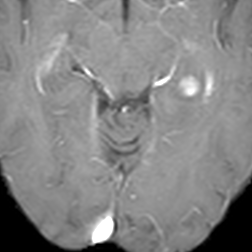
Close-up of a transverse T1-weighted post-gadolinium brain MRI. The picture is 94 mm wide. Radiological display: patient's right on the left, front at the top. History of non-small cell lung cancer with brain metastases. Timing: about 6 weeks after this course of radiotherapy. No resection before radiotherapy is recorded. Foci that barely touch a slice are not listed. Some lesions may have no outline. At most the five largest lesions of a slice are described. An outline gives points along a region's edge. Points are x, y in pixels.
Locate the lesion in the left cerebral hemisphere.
Outline (188, 74) (198, 79) (200, 90) (193, 96) (183, 96) (179, 93) (179, 80).
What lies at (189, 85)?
In the left cerebral hemisphere there is a metastasis, 9 × 8 mm.